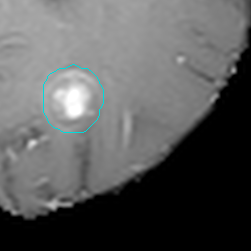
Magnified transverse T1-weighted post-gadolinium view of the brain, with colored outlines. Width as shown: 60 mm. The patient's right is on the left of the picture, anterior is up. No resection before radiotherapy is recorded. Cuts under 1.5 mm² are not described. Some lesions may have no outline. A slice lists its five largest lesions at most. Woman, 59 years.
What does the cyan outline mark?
In the left parietal lobe there is a metastatic lesion, 16 × 15 mm.